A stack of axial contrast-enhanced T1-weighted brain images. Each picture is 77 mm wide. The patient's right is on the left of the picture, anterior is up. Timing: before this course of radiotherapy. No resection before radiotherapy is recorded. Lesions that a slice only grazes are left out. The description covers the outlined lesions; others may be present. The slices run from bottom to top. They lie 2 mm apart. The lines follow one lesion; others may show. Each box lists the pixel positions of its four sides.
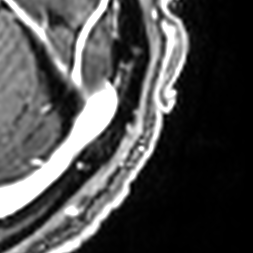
Slice 1: the lesion has no outline here.
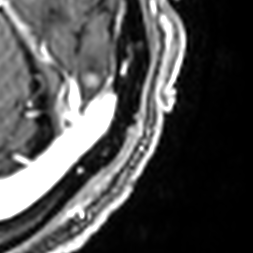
Slice 2: 6 × 5 mm, box left=81, top=71, right=100, bottom=88.
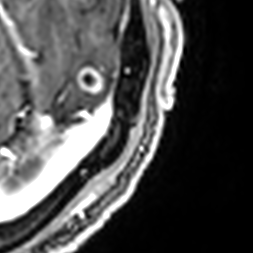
Slice 3: 11 × 9 mm, with a necrotic core, box left=74, top=64, right=107, bottom=99.
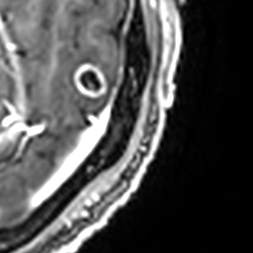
Slice 4: 13 × 11 mm, with a necrotic core, box left=71, top=61, right=111, bottom=101.
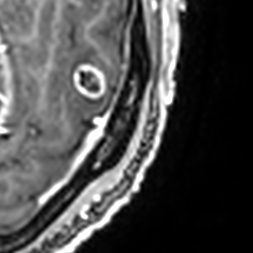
Slice 5: 14 × 11 mm, with a necrotic core, box left=71, top=61, right=107, bottom=101.
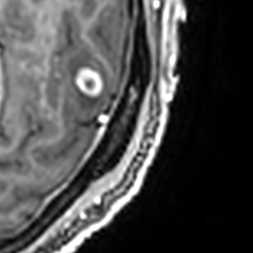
Slice 6: 12 × 10 mm, box left=72, top=64, right=107, bottom=97.
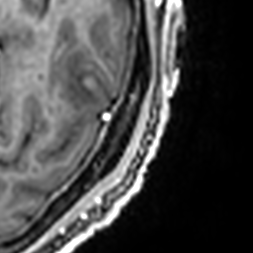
Slice 7: 6 × 5 mm, faint, box left=81, top=74, right=97, bottom=91.
- There is a metastasis in the left temporal lobe.
- It measures 14 × 11 mm in the axial plane and 11 mm in total height, with a volume of 0.78 mL.
- The non-enhancing core makes up 17% of its volume.